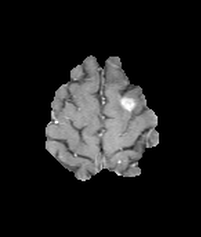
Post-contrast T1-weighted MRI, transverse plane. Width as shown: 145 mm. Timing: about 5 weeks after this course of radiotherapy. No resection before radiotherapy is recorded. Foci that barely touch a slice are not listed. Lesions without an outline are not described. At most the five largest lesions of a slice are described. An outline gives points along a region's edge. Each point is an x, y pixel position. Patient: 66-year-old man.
- In the left frontal region there is an enhancing metastasis, 13 × 11 mm. Position: outline (120, 97) (129, 97) (136, 99) (137, 103) (135, 108) (131, 112) (127, 112) (122, 109) (119, 105).